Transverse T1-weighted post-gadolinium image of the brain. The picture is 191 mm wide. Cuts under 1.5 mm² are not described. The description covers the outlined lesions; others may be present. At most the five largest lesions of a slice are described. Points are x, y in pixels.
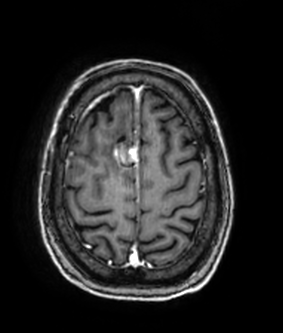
A lesion, 28 × 24 mm, lies in the right frontal lobe. Location in the picture: (120, 153).